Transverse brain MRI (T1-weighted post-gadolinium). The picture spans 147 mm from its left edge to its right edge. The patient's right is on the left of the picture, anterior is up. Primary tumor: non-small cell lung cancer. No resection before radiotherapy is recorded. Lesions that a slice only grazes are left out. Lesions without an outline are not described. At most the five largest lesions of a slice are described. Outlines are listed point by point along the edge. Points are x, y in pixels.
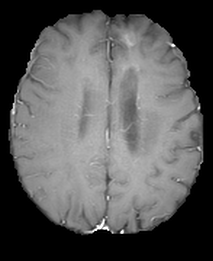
{"lesion 1": "faint lesion in the left frontal lobe, 9 × 5 mm; outline 128,33 131,35 134,43 132,46 129,46 125,41 125,34"}